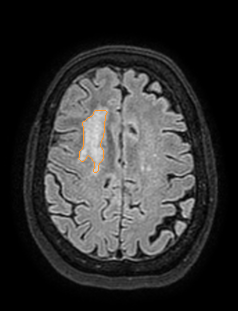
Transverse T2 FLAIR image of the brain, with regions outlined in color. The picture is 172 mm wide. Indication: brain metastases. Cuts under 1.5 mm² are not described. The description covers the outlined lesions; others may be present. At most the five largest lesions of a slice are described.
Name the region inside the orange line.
Edema, covering 4.9 cm² of this slice.